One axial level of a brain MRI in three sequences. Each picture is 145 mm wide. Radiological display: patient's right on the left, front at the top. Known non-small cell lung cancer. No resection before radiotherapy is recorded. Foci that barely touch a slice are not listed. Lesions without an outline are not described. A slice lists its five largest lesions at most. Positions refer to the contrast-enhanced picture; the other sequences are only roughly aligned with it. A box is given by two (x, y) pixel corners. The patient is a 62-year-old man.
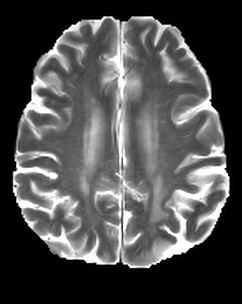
T2-weighted image.
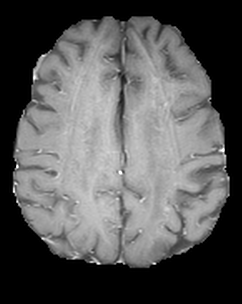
Post-contrast T1-weighted image.
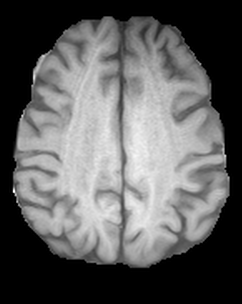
Unenhanced T1-weighted image.
In the left parietal lobe there is a poorly enhancing lesion, 10 × 6 mm. Surrounding edema measures 24 × 15 mm on this slice. Position: box (163, 200)-(170, 216).